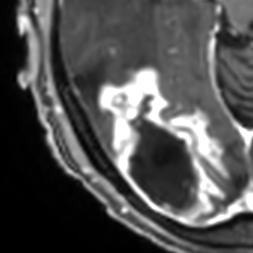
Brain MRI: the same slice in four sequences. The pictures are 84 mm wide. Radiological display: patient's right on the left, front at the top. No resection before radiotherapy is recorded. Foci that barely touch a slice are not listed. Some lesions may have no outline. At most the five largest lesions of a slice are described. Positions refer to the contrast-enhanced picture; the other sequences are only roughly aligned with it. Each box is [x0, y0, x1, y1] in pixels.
Contrast-enhanced T1-weighted image.
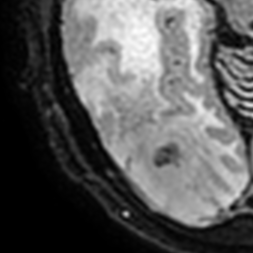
T2 FLAIR image.
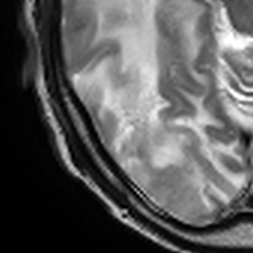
T2-weighted image.
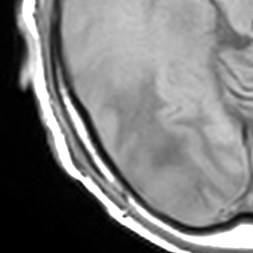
Pre-contrast T1-weighted image.
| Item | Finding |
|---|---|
| Lesion 1 | enhancing mass in the right cerebral hemisphere, 58 × 35 mm, rim-enhancing, edema 51 × 48 mm beside it; box [98, 68, 230, 224] |